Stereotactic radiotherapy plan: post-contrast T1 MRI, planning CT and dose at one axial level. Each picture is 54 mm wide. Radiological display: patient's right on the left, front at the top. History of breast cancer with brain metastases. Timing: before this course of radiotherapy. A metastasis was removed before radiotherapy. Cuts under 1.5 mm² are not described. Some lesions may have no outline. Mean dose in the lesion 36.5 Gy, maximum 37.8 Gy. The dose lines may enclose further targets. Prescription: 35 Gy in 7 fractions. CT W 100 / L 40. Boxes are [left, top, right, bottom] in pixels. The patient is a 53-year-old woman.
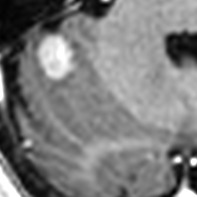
Enhancing tissue at the site of surgery, 14 × 12 mm, lies in the right cerebellar hemisphere. Location in the picture: box [35, 35, 75, 79].
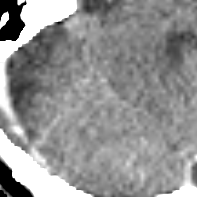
Planning CT at the same level.
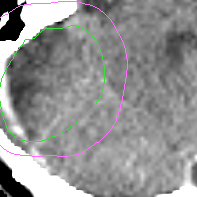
CT with isodose lines: the green line is the prescription dose and the magenta line half of it.
Findings: On this slice all or nearly all of the lesion lies inside the prescription line. The prescription dose covers 100% of the lesion's volume.